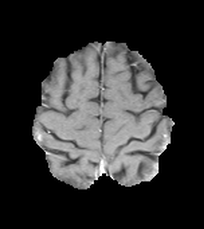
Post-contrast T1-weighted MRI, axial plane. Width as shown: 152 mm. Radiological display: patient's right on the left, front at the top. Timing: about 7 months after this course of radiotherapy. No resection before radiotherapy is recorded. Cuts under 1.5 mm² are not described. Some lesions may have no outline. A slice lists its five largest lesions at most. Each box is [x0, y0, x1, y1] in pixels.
Findings: There is an enhancing metastasis at the surface of the right frontoparietal region, measuring 7 × 5 mm. In the picture: box [36, 133, 43, 142].
Impression: Enhancing lesion at the surface of the right frontoparietal region.